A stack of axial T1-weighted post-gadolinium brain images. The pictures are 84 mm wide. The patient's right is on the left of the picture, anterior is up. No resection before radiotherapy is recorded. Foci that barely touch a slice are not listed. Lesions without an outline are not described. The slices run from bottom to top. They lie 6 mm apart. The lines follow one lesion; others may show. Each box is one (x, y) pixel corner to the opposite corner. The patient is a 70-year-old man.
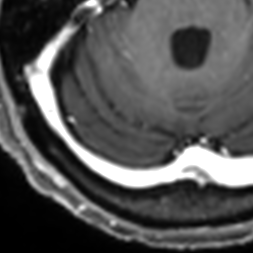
Slice 1: the lesion has no outline here.
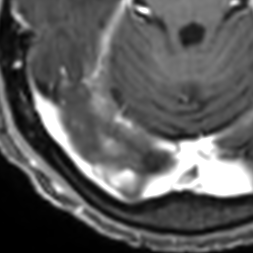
Slice 2: 23 × 13 mm in two parts, parts at box (92, 161) to (143, 194) and box (98, 132) to (127, 158).
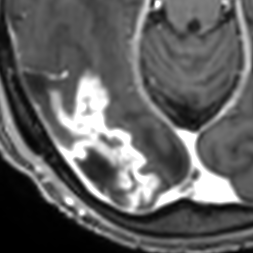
Slice 3: 50 × 27 mm, with a necrotic core, box (50, 71) to (161, 212).
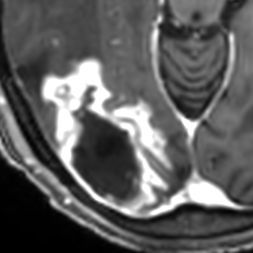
Slice 4: 58 × 35 mm, with a necrotic core, box (41, 59) to (173, 215).
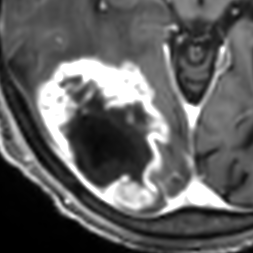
Slice 5: 57 × 40 mm, with a necrotic core, box (35, 56) to (170, 214).
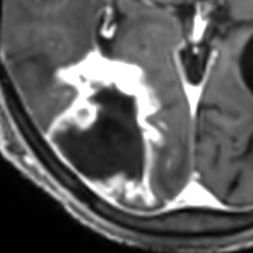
Slice 6: 57 × 41 mm, with a necrotic core, box (44, 47) to (164, 206).
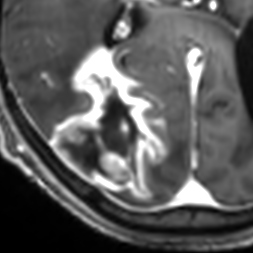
Slice 7: 55 × 40 mm, with a necrotic core, box (48, 44) to (167, 200).
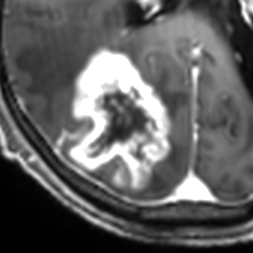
Slice 8: 50 × 39 mm, with a necrotic core, box (56, 47) to (170, 191).
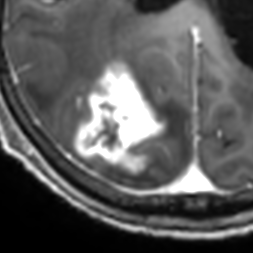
Slice 9: 38 × 32 mm, box (74, 62) to (167, 173).
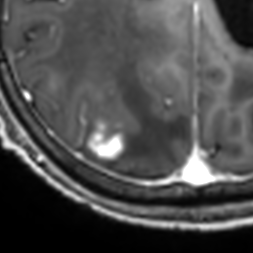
Slice 10: 14 × 13 mm, box (87, 122) to (125, 161).
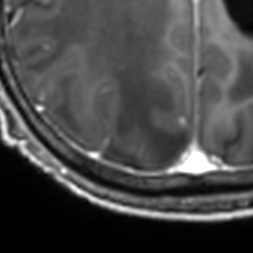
Slice 11: the lesion has no outline here.
- The images show an enhancing mass in the right cerebral hemisphere.
- It measures 58 × 35 mm in the axial plane and 51 mm in total height, with a volume of 52 mL.
- About 28% of the lesion is necrotic.